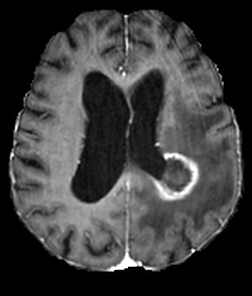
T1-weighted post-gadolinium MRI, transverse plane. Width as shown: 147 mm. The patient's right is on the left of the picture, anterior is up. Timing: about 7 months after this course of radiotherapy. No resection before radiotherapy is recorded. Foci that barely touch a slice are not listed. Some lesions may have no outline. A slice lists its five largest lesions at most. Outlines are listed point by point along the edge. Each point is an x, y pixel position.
A centrally necrotic metastasis in the left frontoparietal region measures 30 × 27 mm. It enhances as a rim around a necrotic center. Location in the picture: outline 164,152 181,153 193,159 200,168 198,184 182,200 161,200 152,183 152,177 160,181 167,173.